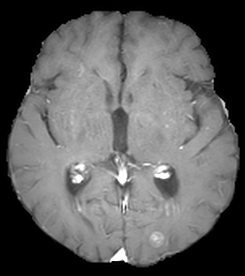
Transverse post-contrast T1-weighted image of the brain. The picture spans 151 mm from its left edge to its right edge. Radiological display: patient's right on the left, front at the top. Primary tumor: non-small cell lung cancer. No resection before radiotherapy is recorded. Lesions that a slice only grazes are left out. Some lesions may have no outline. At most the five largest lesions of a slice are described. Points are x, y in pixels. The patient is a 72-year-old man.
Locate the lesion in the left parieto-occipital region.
(157, 238).
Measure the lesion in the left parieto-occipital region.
About 11 × 9 mm.